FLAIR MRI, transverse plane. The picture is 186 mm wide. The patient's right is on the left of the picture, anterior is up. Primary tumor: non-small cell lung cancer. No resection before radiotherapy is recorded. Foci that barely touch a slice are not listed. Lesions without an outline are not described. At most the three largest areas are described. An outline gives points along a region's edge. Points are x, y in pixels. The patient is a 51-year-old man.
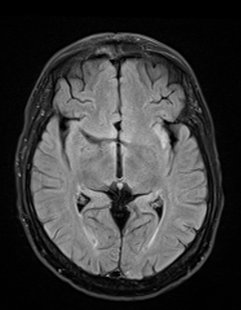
- An area of bright signal 19 × 9 mm across, edema or treatment change, touches no outlined lesion on this slice. Extent of the bright signal: outline 157,125 160,125 161,129 167,134 168,142 165,149 162,149 159,138 154,132 154,128.